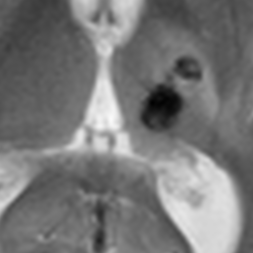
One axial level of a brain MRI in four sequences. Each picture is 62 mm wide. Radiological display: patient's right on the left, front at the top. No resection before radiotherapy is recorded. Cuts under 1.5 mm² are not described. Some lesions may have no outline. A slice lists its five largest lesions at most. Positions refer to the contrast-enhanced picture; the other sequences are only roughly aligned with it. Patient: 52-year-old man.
T2-weighted image.
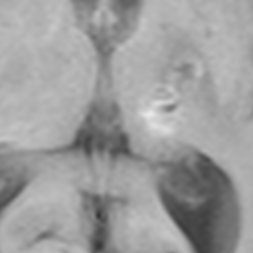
Pre-contrast T1-weighted image.
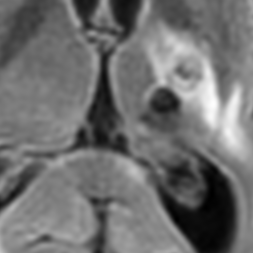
FLAIR image.
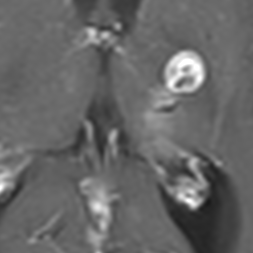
Contrast-enhanced T1-weighted image.
{"lesion 1": "enhancing metastasis in the left deep gray matter, 13 × 11 mm, edema 25 × 16 mm"}